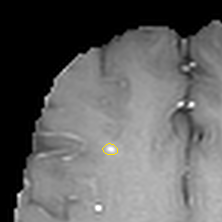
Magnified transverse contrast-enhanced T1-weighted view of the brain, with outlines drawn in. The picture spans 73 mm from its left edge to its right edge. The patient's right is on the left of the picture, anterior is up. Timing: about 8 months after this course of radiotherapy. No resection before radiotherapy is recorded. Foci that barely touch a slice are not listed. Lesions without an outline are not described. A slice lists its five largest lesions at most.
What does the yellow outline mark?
There is an enhancing lesion in the right frontal lobe, measuring 5 mm.